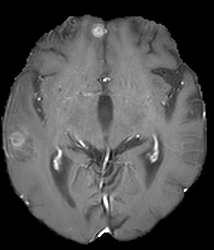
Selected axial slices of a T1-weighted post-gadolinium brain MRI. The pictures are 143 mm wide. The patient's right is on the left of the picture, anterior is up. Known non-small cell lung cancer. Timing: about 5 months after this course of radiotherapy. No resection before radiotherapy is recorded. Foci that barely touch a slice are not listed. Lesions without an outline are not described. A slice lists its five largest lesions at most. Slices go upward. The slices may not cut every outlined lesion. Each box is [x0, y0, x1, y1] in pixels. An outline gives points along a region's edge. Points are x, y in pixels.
Slice 1: Poorly enhancing lesion in the right temporal lobe, 12 × 12 mm, outline 15,130 19,130 25,136 25,144 20,147 13,148 11,144 9,143 9,135; enhancing lesion in the right frontal lobe, 11 × 10 mm, outline 96,24 103,24 106,28 107,34 104,37 93,37 92,36 92,29.
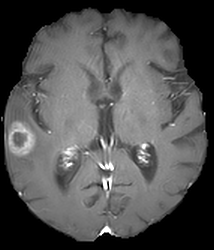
Slice 2: Enhancing lesion in the right temporal lobe, 26 × 21 mm, outline 13,119 25,120 38,138 34,149 23,159 5,146 6,126.
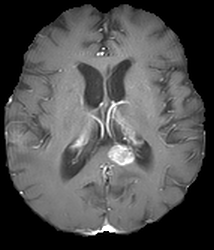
Slice 3: Metastasis in the left cerebral hemisphere, 20 × 15 mm, outline 115,144 128,145 134,151 135,161 131,166 122,167 106,157 105,153.
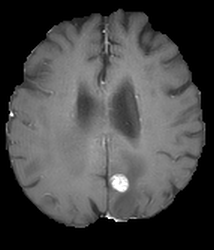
Slice 4: Enhancing metastasis in the left parietal lobe, 15 × 13 mm, outline 119,171 130,181 128,190 123,194 115,191 109,182 110,176.
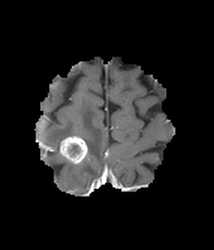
Slice 5: Enhancing metastasis in the right frontoparietal region, 21 × 19 mm, outline 66,135 81,136 87,144 88,152 79,165 60,154 61,140.
The exam shows five outlined metastases, 14 mL in all. The largest by volume, 21 × 19 mm, is in the right frontoparietal region.